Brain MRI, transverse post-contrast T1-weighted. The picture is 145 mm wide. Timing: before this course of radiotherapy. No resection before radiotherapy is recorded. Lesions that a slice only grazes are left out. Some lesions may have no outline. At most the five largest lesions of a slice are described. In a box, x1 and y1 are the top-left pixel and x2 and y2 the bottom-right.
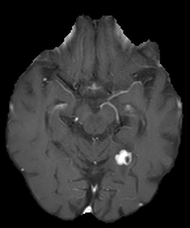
{"lesion 1": "metastatic lesion in the left cerebral hemisphere, 16 × 15 mm, small non-enhancing parts; box x1=114 y1=149 x2=133 y2=167"}